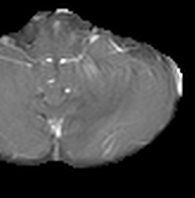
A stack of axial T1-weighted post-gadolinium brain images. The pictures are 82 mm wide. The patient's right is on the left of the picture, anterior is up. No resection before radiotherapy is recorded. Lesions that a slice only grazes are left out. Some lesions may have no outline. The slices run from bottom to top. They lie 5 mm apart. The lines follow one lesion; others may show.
Slice 1: the lesion has no outline here.
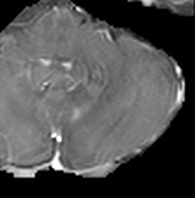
Slice 2: 6 × 4 mm.
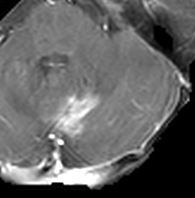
Slice 3: 26 × 19 mm.
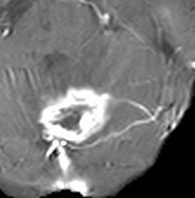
Slice 4: 34 × 24 mm, with a necrotic core.
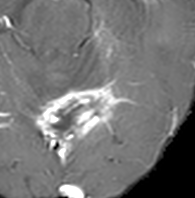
Slice 5: 42 × 27 mm, with a necrotic core.
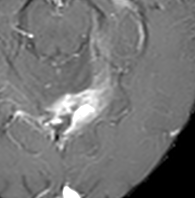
Slice 6: 28 × 18 mm.
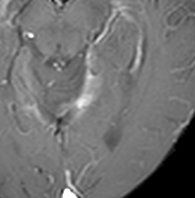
Slice 7: 8 × 6 mm.
{"lesion": "enhancing lesion on both sides of the midline", "size": "42 × 27 mm axial, 26 mm high, 9.9 mL", "necrotic core": "9%"}